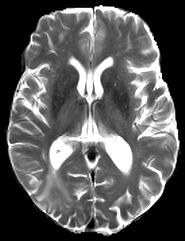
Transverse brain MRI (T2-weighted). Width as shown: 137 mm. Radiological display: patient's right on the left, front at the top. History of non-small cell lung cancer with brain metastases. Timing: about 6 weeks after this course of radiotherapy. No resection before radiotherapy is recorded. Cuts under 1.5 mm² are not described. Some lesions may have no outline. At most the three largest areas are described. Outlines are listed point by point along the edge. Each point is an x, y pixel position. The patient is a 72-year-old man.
Bright signal of 30 × 16 mm, edema or treatment change, lies around an 8 × 7 mm lesion at the surface of the right parieto-occipital region. Extent of the bright signal: outline 48,175 53,178 53,182 50,187 50,196 47,198 48,201 54,202 51,209 53,213 51,215 47,215 45,213 47,208 47,204 44,201 42,201 39,204 39,206 36,206 34,203 35,197 45,188.